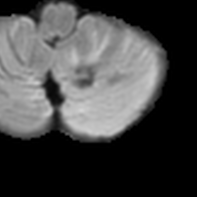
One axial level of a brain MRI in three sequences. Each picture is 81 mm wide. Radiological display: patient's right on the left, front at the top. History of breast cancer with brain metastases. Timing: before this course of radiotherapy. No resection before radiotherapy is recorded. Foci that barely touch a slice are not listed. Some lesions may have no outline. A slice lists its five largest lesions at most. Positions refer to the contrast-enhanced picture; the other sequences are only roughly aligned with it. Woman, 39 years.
FLAIR image.
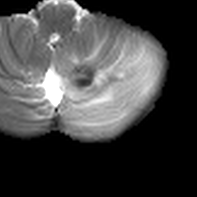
T2-weighted image.
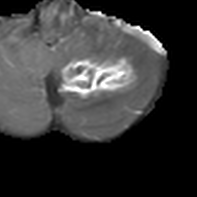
Post-contrast T1-weighted image.
An enhancing lesion, 33 × 20 mm, lies in the left cerebellar hemisphere. It is partly non-enhancing, probably from necrosis. Surrounding edema measures 47 × 41 mm on this slice.